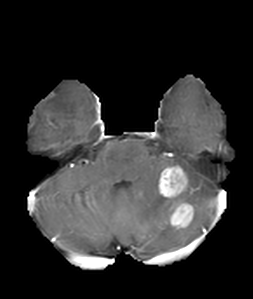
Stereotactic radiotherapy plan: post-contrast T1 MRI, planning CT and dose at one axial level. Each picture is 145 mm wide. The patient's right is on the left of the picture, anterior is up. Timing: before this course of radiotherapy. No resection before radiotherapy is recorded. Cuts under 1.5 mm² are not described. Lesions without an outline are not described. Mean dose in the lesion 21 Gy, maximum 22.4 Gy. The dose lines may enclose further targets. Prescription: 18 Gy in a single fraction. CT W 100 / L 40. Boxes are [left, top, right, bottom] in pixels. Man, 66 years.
In the left cerebellar hemisphere there is a metastasis, 20 × 17 mm. Position: box [158, 165, 188, 197].
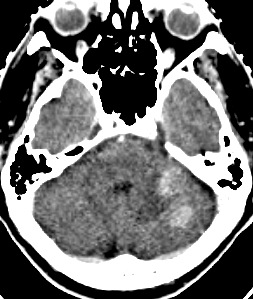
Planning CT at the same level.
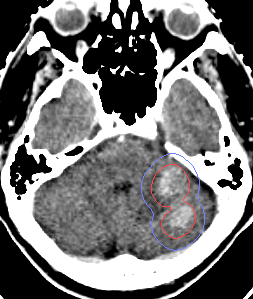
CT with isodose lines: the red line is the prescription dose and the blue line half of it.
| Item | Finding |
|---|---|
| Prescription line | encloses all or nearly all of the lesion on this slice |
| Covered by the prescription dose | 96% of the volume |
| Other targets | in the left cerebellar hemisphere |